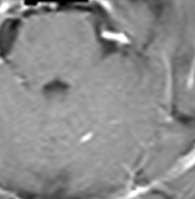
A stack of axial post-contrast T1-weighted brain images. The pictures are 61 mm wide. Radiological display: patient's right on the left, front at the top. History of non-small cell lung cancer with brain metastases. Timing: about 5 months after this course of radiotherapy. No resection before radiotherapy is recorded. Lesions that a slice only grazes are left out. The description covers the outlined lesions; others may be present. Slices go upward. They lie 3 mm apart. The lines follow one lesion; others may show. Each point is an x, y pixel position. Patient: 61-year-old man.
Slice 1: the lesion has no outline here.
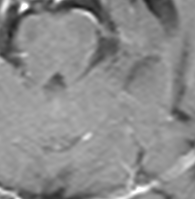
Slice 2: 2 mm, faint, (128, 128).
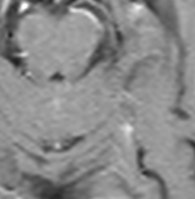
Slice 3: 8 × 6 mm, faint, (125, 129).
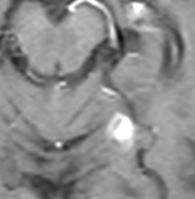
Slice 4: 12 × 11 mm, (120, 130).
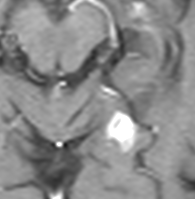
Slice 5: 14 × 12 mm, (119, 129).
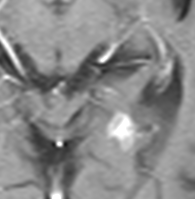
Slice 6: 13 × 11 mm, (122, 128).
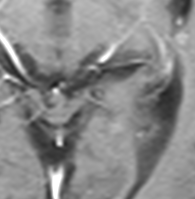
Slice 7: 6 × 4 mm, faint, (118, 128).
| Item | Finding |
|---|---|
| Lesion | enhancing metastasis in the left temporo-occipital region |
| Size | 14 × 12 mm axial, 16 mm high, 1.1 mL |